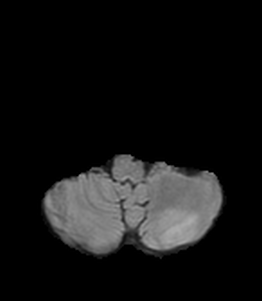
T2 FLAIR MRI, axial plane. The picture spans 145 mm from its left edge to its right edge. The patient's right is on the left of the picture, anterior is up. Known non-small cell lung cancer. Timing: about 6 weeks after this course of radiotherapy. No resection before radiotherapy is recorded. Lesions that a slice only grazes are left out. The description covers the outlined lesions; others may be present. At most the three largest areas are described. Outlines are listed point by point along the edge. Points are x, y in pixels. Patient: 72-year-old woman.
Edema of 31 × 21 mm surrounds a 10 × 8 mm lesion in the left cerebellar hemisphere. Extent of the bright signal: outline 170,210 196,214 200,219 200,232 192,241 176,248 155,248 148,241 156,236 160,218, with a gap at outline 172,231 179,232 181,241 174,246 167,246 165,242 166,235.